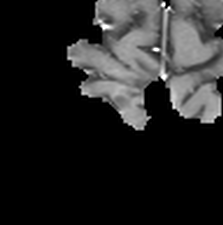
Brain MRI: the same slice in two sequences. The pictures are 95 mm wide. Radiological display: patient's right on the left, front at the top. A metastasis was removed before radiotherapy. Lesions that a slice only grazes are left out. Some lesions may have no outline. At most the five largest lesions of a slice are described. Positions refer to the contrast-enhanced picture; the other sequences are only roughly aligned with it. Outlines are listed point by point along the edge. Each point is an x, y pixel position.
Contrast-enhanced T1-weighted image.
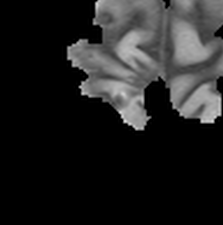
Unenhanced T1-weighted image.
Findings: A faint lesion at the surface of the right frontoparietal region measures 6 × 4 mm. Position: outline (117, 86) (123, 86) (127, 93) (125, 95) (114, 95) (112, 91).
Impression: Lesion at the surface of the right frontoparietal region.